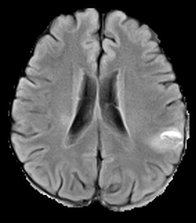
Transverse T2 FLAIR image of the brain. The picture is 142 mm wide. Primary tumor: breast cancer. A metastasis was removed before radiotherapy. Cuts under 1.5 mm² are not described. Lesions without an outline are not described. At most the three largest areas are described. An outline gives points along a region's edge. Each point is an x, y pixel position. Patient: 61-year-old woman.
{"edema 1": "27 × 16 mm in the left temporoparietal region; outline 174,128 176,128 182,136 175,132 170,132 169,131 166,133 163,136 160,142 157,145 157,146 160,149 165,151 165,153 160,154 154,151 149,146 146,145 146,142 149,141 153,136 157,136 157,137 159,134 162,133 165,130 168,129 171,130"}